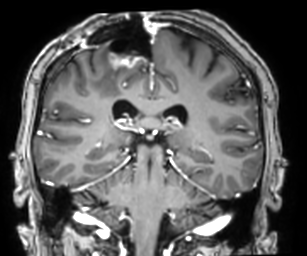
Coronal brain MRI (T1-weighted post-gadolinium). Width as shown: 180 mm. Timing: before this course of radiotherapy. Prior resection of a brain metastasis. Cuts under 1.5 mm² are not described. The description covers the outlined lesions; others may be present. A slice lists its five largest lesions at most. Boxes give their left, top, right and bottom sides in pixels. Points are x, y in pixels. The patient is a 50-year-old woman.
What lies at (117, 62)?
Enhancing tissue at the site of surgery over the right frontoparietal region measures 24 mm long and up to 7 mm thick.
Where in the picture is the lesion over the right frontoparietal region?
Box left=107, top=52, right=148, bottom=71.
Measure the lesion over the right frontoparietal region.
About 24 mm long and up to 7 mm thick.